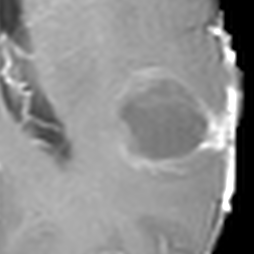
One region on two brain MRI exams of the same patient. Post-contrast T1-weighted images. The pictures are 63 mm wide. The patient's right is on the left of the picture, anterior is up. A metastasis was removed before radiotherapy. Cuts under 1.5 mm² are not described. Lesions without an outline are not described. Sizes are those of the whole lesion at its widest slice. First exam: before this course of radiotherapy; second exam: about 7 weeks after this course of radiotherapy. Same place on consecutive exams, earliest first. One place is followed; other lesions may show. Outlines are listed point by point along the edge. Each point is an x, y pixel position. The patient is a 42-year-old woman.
First exam: 32 × 27 mm, 9.7 mL, faint, outline 146,66 178,75 224,126 223,146 186,171 135,170 119,153 111,109 120,83.
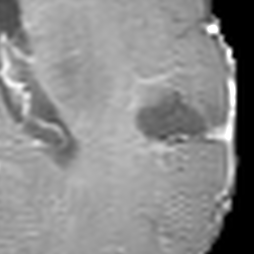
Second exam: 22 × 18 mm, 2.4 mL, faint, outline 165,95 178,95 212,118 206,140 182,148 183,158 175,168 152,163 146,150 133,147 127,137 128,119 137,111 149,110.
- Enhancing tissue at the operated site in the left cerebral hemisphere is followed.
- On the second exam, it decreased from 32 to 22 mm (volume 9.7 to 2.4 mL).